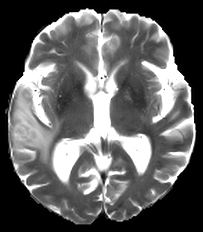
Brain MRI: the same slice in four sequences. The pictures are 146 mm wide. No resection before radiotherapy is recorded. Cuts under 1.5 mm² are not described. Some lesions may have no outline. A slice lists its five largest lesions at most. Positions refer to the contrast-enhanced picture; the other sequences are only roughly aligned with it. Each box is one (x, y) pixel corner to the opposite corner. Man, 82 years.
T2-weighted image.
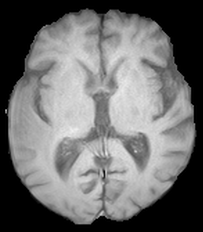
Unenhanced T1-weighted image.
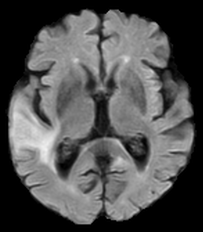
T2 FLAIR image.
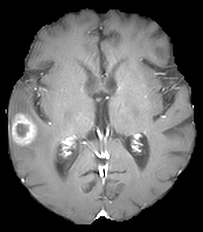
Contrast-enhanced T1-weighted image.
- A metastasis in the right temporal lobe measures 26 × 22 mm. It has a non-enhancing center. Edema of 42 × 21 mm is outlined next to it on this slice. Location in the picture: box (9, 112) to (39, 147).